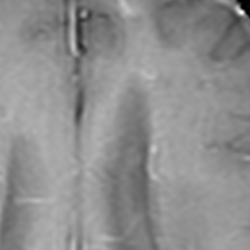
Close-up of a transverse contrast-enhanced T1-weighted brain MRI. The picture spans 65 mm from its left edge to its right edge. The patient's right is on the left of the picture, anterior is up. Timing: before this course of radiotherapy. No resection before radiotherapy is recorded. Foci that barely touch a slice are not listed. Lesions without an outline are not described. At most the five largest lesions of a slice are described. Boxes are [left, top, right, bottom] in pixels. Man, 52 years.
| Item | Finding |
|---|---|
| Lesion 1 | lesion in the left frontal lobe, 8 × 6 mm in the part shown, faint; box [111, 0, 137, 22] |
| Lesion 2 | faint lesion in the left frontal lobe, 4 mm; box [142, 68, 159, 80] |